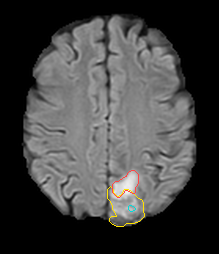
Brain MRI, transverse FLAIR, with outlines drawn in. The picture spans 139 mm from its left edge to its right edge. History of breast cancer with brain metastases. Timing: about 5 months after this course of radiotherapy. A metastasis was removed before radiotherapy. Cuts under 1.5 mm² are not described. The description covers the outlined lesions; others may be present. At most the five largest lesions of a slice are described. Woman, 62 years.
Yellow: tumor; cyan: non-enhancing core; red: FLAIR-bright signal (edema or treatment change).
{"lesion 1": "outlined tumor tissue in the left parieto-occipital region, 29 × 24 mm, edema 20 × 14 mm beside it"}